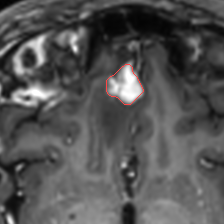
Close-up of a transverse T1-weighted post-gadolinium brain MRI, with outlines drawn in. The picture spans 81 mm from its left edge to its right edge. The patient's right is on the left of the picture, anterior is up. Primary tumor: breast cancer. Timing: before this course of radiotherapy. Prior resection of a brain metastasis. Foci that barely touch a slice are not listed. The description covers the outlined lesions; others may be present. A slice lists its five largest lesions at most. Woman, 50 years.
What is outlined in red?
An enhancing lesion in the paramedian frontal region measures 14 × 13 mm.